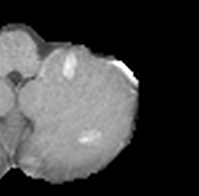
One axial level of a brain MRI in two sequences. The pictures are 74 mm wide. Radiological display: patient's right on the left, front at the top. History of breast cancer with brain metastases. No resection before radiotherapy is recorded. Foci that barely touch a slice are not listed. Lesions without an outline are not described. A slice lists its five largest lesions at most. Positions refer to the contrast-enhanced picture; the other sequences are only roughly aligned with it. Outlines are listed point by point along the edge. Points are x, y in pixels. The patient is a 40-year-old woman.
T1-weighted post-gadolinium image.
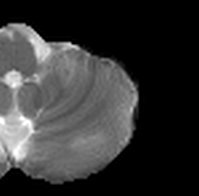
T2-weighted image.
An enhancing lesion, 10 × 5 mm, lies in the left cerebellar hemisphere. Position: outline 69,53 77,56 77,65 73,78 68,80 63,75 63,63. In the left cerebellar hemisphere there is a lesion, 9 × 5 mm. Its enhancement is faint at this level. Bright T2/FLAIR signal (edema or treatment change) of 13 × 7 mm surrounds it. Location in the picture: outline 85,130 99,130 102,135 89,144 81,144 79,136.